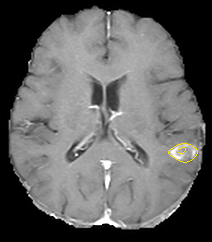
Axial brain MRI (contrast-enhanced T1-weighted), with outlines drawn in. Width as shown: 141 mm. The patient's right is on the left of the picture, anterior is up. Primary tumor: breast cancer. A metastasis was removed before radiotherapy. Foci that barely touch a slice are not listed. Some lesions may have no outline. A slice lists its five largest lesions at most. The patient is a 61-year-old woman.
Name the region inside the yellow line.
Enhancing tissue at the site of surgery, 19 × 12 mm, lies in the left temporoparietal region.